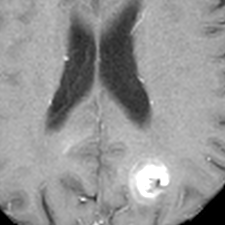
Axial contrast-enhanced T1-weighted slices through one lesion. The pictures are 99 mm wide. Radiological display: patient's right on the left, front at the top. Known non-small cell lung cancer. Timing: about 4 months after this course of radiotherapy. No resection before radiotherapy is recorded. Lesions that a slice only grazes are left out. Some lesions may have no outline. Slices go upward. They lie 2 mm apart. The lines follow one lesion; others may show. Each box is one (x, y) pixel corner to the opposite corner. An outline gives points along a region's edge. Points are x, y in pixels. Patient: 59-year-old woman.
Slice 1: the lesion has no outline here.
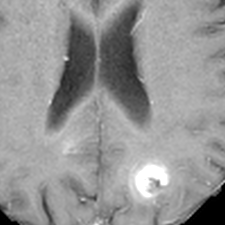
Slice 2: 6 × 5 mm, faint, outline 66,144 73,144 76,147 76,153 66,153.
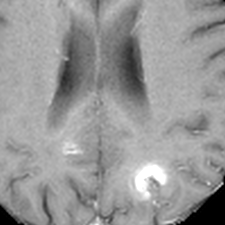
Slice 3: 11 × 8 mm, outline 67,139 78,144 85,155 64,157 59,148.
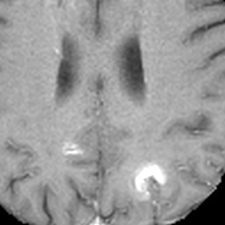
Slice 4: 10 × 7 mm, outline 66,141 78,144 84,155 64,157 59,148.
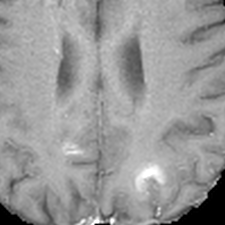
Slice 5: 9 × 6 mm, outline 66,144 75,144 81,148 83,153 79,156 67,156 63,153 63,147.
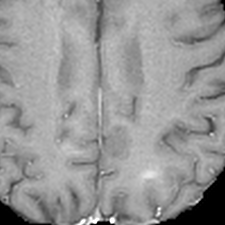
Slice 6: 3 mm, faint, box (63, 144) to (70, 151).
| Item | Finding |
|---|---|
| Lesion | enhancing metastasis in the right parietal lobe |
| Size | 11 × 8 mm axial, 10 mm high, 0.33 mL |